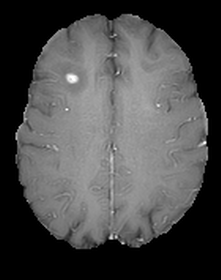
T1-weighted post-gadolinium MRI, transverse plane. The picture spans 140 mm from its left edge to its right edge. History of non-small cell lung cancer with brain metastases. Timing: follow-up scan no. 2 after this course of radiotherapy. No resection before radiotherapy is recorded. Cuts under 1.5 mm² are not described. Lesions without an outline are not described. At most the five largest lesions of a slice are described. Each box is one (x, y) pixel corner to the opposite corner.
{"lesion 1": "metastasis in the right frontal lobe, 10 × 8 mm; box (65, 72) to (80, 85)"}